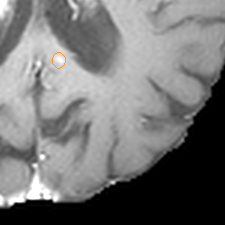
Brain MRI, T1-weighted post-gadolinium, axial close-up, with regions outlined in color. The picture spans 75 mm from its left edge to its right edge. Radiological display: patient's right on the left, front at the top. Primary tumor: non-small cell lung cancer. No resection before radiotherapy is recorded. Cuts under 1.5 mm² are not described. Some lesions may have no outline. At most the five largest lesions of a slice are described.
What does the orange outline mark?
A faint lesion in the left cerebral hemisphere measures 5 × 4 mm.